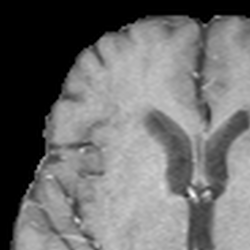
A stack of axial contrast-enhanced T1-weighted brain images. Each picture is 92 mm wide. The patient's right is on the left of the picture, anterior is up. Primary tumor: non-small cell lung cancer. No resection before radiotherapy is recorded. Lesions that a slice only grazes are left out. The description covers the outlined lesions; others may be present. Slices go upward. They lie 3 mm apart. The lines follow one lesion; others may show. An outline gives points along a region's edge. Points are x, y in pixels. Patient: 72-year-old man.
Slice 1: the lesion has no outline here.
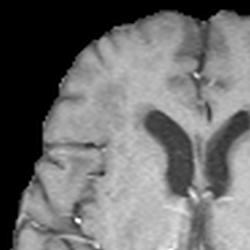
Slice 2: 6 × 5 mm, faint, outline 55,148 65,148 67,158 57,159 53,155.
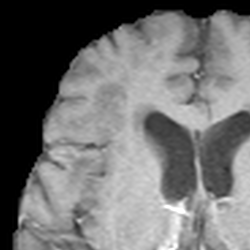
Slice 3: 10 × 7 mm, faint, outline 59,145 69,145 76,148 78,158 74,162 57,162 52,159 51,151.
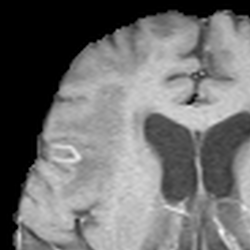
Slice 4: 13 × 10 mm, with a necrotic core, outline 49,143 74,143 81,159 71,165 52,162 48,158.
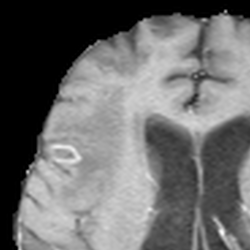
Slice 5: 12 × 8 mm, with a necrotic core, outline 54,142 75,146 81,153 80,162 76,165 57,162 49,153.
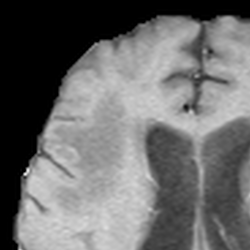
Slice 6: 11 × 8 mm, faint, outline 56,145 75,146 81,153 80,159 73,165 60,162 50,153.
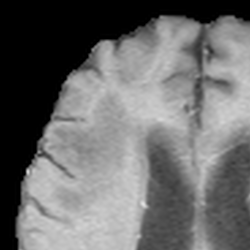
Slice 7: the lesion has no outline here.
Findings: The images show an enhancing lesion in the right frontal lobe. It measures 13 × 10 mm in the axial plane and 15 mm in total height, with a volume of 0.79 mL. About 16% of the lesion is necrotic.